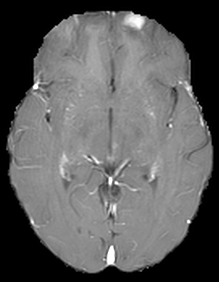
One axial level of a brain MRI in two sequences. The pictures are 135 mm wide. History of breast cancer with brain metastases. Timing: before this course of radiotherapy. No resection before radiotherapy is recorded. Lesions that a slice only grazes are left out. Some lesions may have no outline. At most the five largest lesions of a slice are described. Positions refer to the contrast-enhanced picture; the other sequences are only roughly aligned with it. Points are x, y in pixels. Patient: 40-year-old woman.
T1-weighted post-gadolinium image.
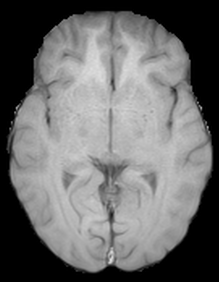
Pre-contrast T1-weighted image.
Findings: There is a poorly enhancing lesion near the midline, measuring 5 × 4 mm. Location in the picture: (114, 144). There is a metastatic lesion in the left frontal lobe, measuring 15 × 13 mm. Location in the picture: (135, 21).
Impression: Multiple brain metastases.